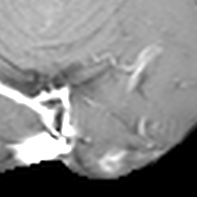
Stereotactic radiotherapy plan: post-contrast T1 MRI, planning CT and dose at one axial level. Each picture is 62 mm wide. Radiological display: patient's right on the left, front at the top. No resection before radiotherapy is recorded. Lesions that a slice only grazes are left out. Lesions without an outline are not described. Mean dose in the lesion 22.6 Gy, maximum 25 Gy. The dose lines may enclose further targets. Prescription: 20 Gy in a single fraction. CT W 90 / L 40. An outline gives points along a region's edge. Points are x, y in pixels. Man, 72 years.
There is an enhancing nodule in the left occipital lobe, measuring 12 × 9 mm. Position: outline 109,147 125,148 129,158 115,176 101,176 97,172 97,161.
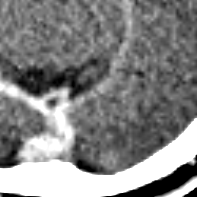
Planning CT at the same level.
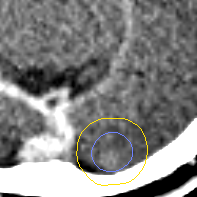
CT with isodose lines: the blue line is the prescription dose and the yellow line half of it.
On this slice part of the lesion lies inside the prescription line. The prescription dose covers 82% of the lesion's volume. The half-dose line encloses 23 × 22 mm on this slice.